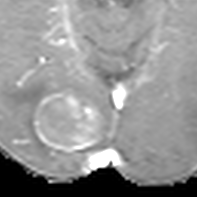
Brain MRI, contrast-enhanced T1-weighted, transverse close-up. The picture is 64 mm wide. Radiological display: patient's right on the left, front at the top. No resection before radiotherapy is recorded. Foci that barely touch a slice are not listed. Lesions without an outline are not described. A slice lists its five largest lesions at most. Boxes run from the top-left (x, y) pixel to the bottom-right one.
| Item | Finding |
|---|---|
| Lesion 1 | enhancing mass near the tentorium on the right, 25 × 20 mm, necrotic center; box (32, 91) to (107, 153) |